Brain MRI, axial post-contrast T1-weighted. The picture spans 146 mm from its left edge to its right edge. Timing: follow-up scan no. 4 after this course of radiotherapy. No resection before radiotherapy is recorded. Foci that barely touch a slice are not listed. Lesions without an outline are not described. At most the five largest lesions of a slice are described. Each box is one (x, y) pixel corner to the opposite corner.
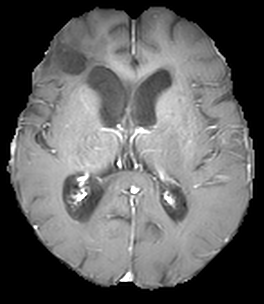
There is a lesion in the left parieto-occipital region, measuring 15 × 9 mm. It barely stands out from the surrounding brain here. Location in the picture: box (146, 222) to (166, 246).